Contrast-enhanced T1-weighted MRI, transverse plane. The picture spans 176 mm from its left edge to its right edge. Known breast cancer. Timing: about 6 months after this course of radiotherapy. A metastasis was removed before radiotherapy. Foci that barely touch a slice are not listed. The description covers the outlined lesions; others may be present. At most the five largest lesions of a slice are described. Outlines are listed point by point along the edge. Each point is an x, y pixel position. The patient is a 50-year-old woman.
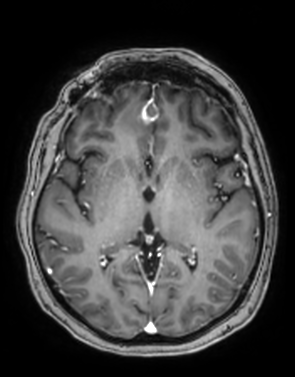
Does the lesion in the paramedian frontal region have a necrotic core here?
Yes, a necrotic core is outlined in it.
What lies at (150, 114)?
An enhancing metastasis in the paramedian frontal region measures 18 × 14 mm. Its center does not enhance, in keeping with necrosis.